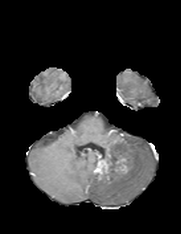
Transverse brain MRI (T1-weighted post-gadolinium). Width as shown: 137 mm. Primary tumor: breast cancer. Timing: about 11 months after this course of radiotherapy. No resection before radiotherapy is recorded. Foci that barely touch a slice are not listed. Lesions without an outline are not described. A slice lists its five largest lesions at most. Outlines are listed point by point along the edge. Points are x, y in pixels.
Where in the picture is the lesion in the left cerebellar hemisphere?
Outline (107, 153) (116, 161) (118, 159) (120, 155) (130, 159) (127, 164) (129, 169) (128, 174) (120, 176) (115, 182) (110, 185) (105, 185) (100, 182) (98, 180) (98, 175) (93, 173) (93, 169) (98, 163) (98, 160) (103, 159).
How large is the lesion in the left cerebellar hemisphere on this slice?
About 30 × 23 mm.
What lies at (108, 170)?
In the left cerebellar hemisphere there is an enhancing mass, 30 × 23 mm.